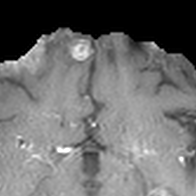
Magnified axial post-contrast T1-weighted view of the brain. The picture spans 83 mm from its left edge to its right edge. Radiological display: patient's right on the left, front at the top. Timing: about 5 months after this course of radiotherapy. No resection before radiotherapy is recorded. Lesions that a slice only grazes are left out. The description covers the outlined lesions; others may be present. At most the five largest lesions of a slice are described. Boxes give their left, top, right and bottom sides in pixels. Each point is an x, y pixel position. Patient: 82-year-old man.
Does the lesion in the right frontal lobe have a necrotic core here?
No necrotic core is outlined in it.
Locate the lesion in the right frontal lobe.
Box left=72, top=39, right=95, bottom=61.
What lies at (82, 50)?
An enhancing lesion in the right frontal lobe measures 10 × 9 mm.